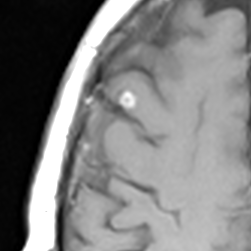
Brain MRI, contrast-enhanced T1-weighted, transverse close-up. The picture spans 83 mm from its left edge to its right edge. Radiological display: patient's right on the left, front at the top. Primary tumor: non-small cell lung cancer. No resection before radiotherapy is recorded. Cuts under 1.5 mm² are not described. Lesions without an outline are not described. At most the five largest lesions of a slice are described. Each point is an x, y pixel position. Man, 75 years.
There is an enhancing metastasis in the right frontal lobe, measuring 8 × 8 mm. Position: (129, 100).